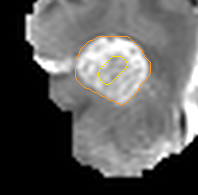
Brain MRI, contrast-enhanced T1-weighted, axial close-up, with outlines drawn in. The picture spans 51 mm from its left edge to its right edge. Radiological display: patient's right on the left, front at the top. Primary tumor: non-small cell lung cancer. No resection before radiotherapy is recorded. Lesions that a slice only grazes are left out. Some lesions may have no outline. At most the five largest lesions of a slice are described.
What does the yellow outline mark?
The necrotic core, 8 × 5 mm.
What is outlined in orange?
An enhancing metastasis in the right frontoparietal region measures 19 × 18 mm. Its center does not enhance, in keeping with necrosis.